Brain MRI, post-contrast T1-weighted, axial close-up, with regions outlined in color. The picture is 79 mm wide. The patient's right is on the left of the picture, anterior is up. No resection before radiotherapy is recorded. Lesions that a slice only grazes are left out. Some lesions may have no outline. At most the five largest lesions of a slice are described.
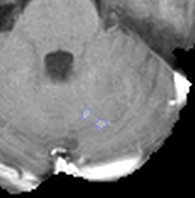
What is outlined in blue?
There is a lesion in the left medial cerebellum, measuring 4 mm. It is faint on this slice. In the left cerebellar hemisphere there is a lesion, 4 mm. It is faint on this slice.